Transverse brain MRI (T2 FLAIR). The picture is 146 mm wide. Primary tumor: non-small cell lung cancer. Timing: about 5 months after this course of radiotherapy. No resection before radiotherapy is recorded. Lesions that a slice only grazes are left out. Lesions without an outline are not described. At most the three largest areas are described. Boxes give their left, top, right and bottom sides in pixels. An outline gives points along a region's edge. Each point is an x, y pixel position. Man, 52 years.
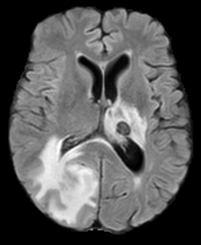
Findings: Edema of 37 × 33 mm surrounds an 8 × 6 mm lesion in the left deep gray matter. Extent of the bright signal: box left=101, top=100, right=148, bottom=145. Edema of 42 × 28 mm surrounds a 27 × 22 mm lesion in the right parieto-occipital region. Extent of the bright signal: outline (73, 163) (81, 167) (86, 166) (92, 172) (96, 181) (96, 186) (95, 192) (91, 198) (94, 205) (93, 206) (86, 205) (78, 214) (76, 219) (71, 221) (61, 219) (53, 209) (58, 206) (62, 210) (65, 210) (66, 208) (62, 203) (60, 196) (61, 195) (64, 197) (73, 197) (79, 191) (82, 185) (82, 175) (79, 172) (73, 172) (70, 169) (70, 166). A further patch of bright signal, 47 × 28 mm, borders the same lesion. Extent of the bright signal: outline (52, 136) (62, 142) (62, 146) (59, 149) (58, 155) (60, 161) (73, 149) (77, 151) (78, 156) (74, 160) (69, 161) (67, 163) (62, 163) (60, 165) (55, 174) (56, 188) (51, 187) (47, 194) (40, 199) (37, 196) (42, 186) (37, 185) (34, 180) (44, 172) (44, 166) (40, 159) (40, 154) (46, 147) (48, 140).
Impression: Perilesional edema or treatment change.